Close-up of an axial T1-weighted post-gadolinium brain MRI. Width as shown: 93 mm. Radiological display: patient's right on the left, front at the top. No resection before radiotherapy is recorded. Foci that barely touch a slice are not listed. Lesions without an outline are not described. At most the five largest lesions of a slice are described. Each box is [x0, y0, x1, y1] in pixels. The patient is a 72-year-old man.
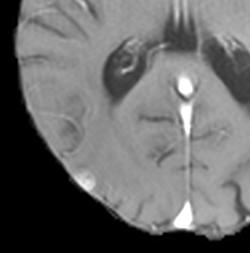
- An enhancing metastasis, 8 × 7 mm, lies at the surface of the right parieto-occipital region. Position: box [79, 171, 96, 190].